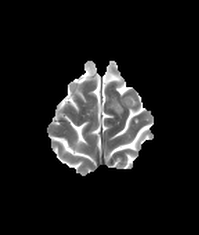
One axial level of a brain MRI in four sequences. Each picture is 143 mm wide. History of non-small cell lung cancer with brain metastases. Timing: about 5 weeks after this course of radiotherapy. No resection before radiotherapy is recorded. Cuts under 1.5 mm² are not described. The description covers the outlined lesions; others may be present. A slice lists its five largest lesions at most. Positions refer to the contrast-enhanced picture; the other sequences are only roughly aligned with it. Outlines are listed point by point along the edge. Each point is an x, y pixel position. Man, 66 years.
T2-weighted image.
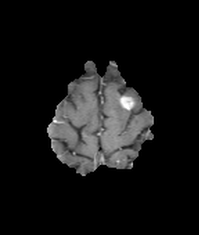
T1-weighted post-gadolinium image.
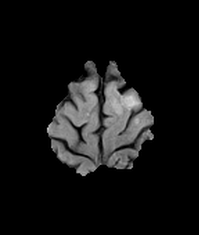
FLAIR image.
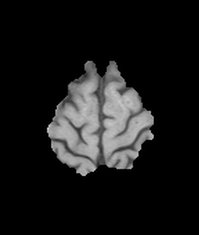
Pre-contrast T1-weighted image.
- An enhancing metastasis, 14 × 10 mm, lies in the left frontal region. Position: outline 125,95 133,97 137,101 137,107 133,111 128,111 119,105 119,99.